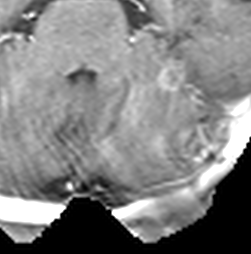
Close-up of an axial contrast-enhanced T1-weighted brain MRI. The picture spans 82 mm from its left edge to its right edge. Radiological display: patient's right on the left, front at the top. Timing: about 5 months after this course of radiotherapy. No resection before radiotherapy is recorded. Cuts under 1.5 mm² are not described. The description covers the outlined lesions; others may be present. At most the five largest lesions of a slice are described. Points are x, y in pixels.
A poorly enhancing lesion, 13 × 11 mm, lies in the left posterior fossa. Position: (171, 74).